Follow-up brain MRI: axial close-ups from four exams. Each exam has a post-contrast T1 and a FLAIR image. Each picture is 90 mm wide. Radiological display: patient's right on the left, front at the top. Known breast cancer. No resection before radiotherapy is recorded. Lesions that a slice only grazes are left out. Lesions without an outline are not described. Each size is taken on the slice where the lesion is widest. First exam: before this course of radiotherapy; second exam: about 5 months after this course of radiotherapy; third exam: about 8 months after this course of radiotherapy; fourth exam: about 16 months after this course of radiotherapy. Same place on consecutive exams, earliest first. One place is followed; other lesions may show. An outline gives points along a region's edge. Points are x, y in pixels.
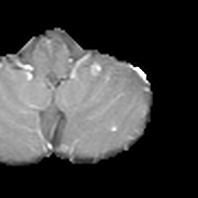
First exam: no lesion outlined at this place.
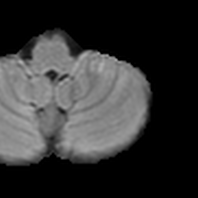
First exam, FLAIR image.
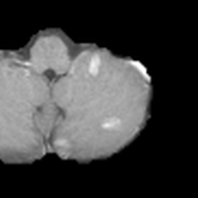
Second exam: 10 × 5 mm, 0.28 mL, faint, outline 113,115 120,118 122,126 119,129 104,129 102,127 102,121.
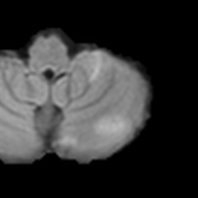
Second exam, FLAIR: edema 14 × 8 mm at this level, 0.61 mL in all.
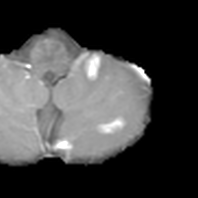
Third exam: 15 × 8 mm, 0.56 mL, outline 113,118 124,118 126,124 117,133 111,135 103,135 98,132 98,125 101,122 107,122.
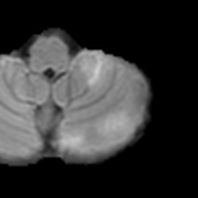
Third exam, FLAIR: edema 5 × 4 mm at this level, 0.18 mL in all.
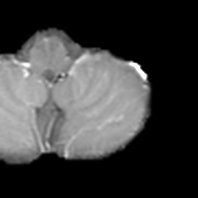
Fourth exam: no lesion outlined at this place.
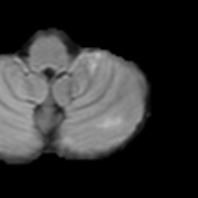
Fourth exam, FLAIR image.
{"lesion": "lesion in the left cerebellar hemisphere", "second exam": "has newly appeared (10 mm)", "third exam": "has grown from 10 to 15 mm", "fourth exam": "is no longer outlined (previously 15 mm)"}